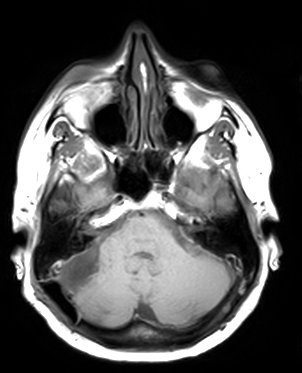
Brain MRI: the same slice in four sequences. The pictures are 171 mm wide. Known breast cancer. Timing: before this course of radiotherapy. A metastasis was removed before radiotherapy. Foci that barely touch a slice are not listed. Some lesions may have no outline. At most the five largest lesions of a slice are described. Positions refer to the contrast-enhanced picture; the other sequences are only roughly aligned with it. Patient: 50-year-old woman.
Pre-contrast T1-weighted image.
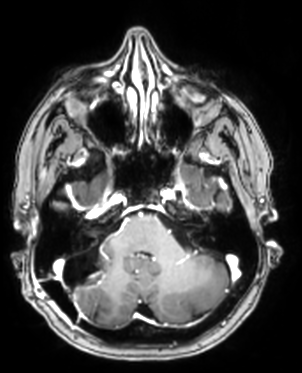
T1-weighted post-gadolinium image.
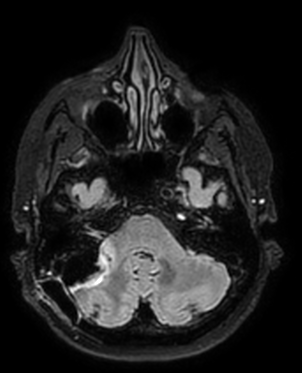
FLAIR image.
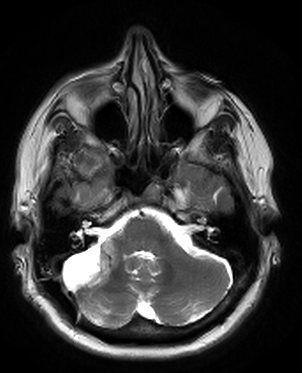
T2-weighted image.
There is enhancing tissue at the operated site over the right cerebellar hemisphere, measuring 24 mm from end to end in two parts. Surrounding edema measures 36 × 15 mm on this slice. At the surface of the right cerebellar hemisphere there is enhancing tissue at the site of surgery, 8 × 4 mm. It shares the same area of edema.